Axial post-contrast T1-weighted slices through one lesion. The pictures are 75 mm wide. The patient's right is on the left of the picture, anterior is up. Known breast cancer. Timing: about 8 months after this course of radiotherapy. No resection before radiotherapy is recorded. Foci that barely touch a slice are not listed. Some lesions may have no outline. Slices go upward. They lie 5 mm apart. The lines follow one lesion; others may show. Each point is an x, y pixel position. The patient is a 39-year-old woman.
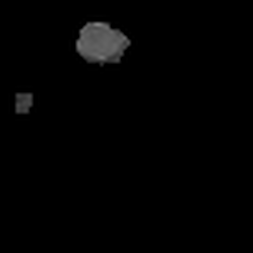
Slice 1: the lesion has no outline here.
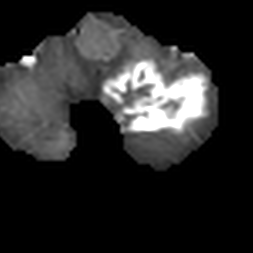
Slice 2: 33 × 22 mm, (142, 101).
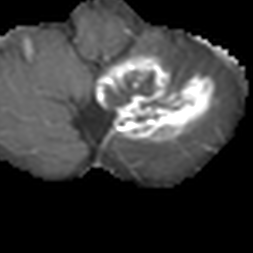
Slice 3: 36 × 26 mm, with a necrotic core, (139, 90).
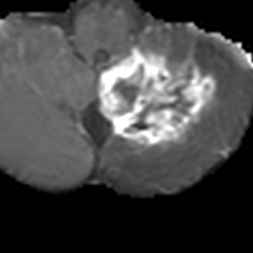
Slice 4: 38 × 32 mm, (148, 100).
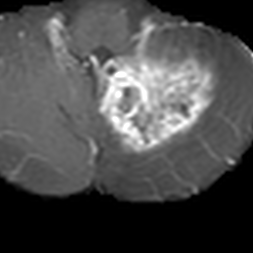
Slice 5: 37 × 29 mm, (146, 102).
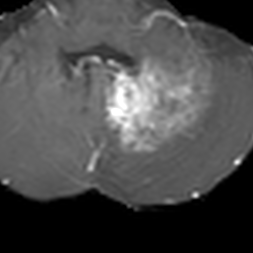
Slice 6: 34 × 27 mm, (145, 105).
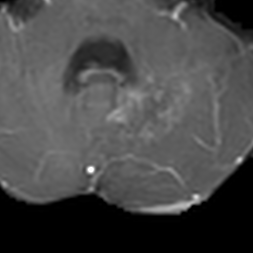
Slice 7: 26 × 18 mm, faint, (152, 108).
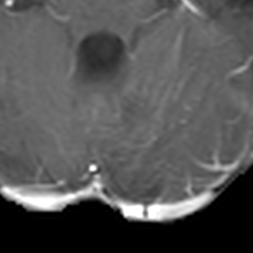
Slice 8: the lesion has no outline here.
There is a metastasis in the left cerebellar hemisphere. It measures 38 × 32 mm in the axial plane and 32 mm in total height, with a volume of 18 mL. The non-enhancing core makes up 6% of its volume.